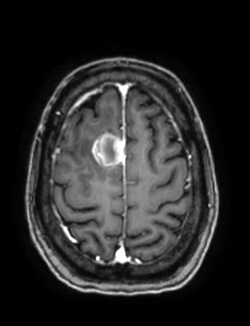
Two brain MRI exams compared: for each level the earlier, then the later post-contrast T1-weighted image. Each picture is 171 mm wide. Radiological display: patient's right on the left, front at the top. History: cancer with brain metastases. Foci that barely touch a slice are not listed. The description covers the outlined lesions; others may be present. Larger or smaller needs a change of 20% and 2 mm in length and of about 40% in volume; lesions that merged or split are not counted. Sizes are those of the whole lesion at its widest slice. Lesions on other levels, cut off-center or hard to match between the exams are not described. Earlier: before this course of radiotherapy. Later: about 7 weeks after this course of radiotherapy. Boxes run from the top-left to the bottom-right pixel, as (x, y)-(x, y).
Level 1, earlier: lesion in the right frontal lobe, 29 mm, box (92, 131)-(125, 172).
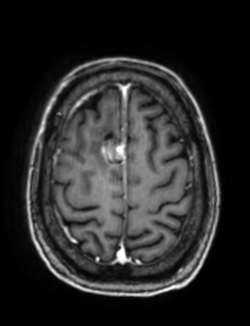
Level 1, later: the lesion in the right frontal lobe measures 29 mm, previously 29 mm (volume 6.7 to 7.7 mL), box (90, 131)-(124, 171).
{"outlined metastases": "1 earlier, 1 later", "their volume": "6.7 to 7.7 mL"}